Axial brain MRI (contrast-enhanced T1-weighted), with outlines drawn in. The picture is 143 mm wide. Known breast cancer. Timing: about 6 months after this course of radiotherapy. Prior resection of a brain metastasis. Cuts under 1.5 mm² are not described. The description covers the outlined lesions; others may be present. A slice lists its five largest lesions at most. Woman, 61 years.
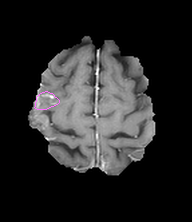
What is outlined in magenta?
Outlined tissue at the operated site, 19 × 12 mm, lies in the right frontoparietal region. It is faint on this slice.